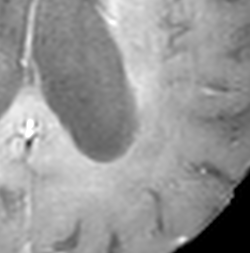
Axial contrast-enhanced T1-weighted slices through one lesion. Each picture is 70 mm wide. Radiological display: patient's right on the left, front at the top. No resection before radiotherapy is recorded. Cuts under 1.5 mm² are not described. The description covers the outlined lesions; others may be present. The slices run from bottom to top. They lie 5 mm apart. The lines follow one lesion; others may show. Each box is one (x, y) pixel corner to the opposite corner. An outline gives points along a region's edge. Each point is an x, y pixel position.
Slice 1: the lesion has no outline here.
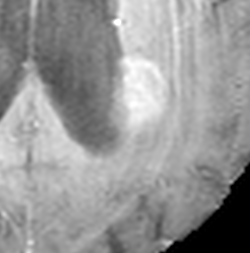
Slice 2: 20 × 14 mm, box (113, 56) to (167, 127).
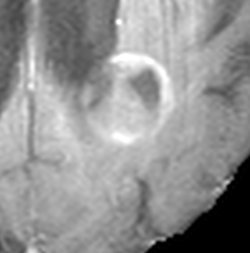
Slice 3: 27 × 26 mm, with a necrotic core, box (82, 52) to (174, 145).
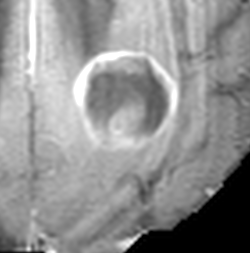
Slice 4: 31 × 30 mm, with a necrotic core, box (73, 48) to (181, 152).
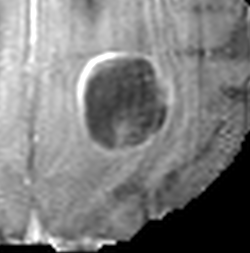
Slice 5: 31 × 29 mm, with a necrotic core, box (77, 52) to (174, 156).
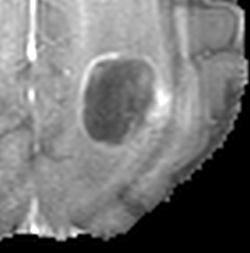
Slice 6: 30 × 27 mm, with a necrotic core, box (77, 52) to (174, 152).
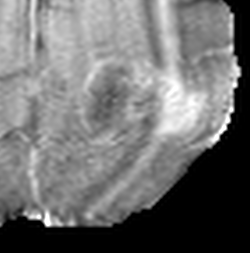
Slice 7: 37 × 25 mm, with a necrotic core, box (77, 59) to (206, 149).
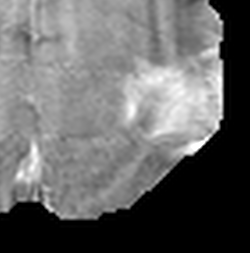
Slice 8: 25 × 22 mm, with a necrotic core, box (117, 59) to (195, 140).
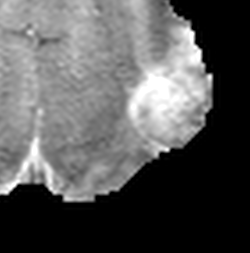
Slice 9: 14 × 5 mm, outline 157,77 164,79 165,84 146,97 138,117 133,118 128,111 139,87.
There is a centrally necrotic metastasis in the left frontoparietal region. Overall size: 37 × 25 mm axially, 39 mm craniocaudally; volume 18 mL. The non-enhancing core makes up 40% of its volume.